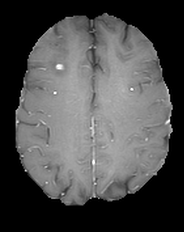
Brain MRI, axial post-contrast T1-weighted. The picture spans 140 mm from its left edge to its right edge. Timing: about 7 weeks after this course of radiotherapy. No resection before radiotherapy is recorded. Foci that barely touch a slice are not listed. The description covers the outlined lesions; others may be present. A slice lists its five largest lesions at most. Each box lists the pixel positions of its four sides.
- There is an enhancing nodule in the right frontal lobe, measuring 8 × 7 mm. Position: box left=55, top=63, right=65, bottom=71.